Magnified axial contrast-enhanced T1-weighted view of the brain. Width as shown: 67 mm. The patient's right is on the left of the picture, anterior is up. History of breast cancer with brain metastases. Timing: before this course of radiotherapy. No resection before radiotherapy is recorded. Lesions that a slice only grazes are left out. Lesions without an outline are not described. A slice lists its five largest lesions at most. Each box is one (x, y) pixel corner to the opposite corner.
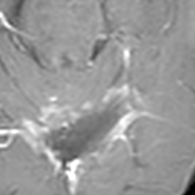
- There is a poorly enhancing lesion in the cerebellum on both sides of the midline, measuring 36 × 23 mm. In the picture: box (22, 86) to (124, 161).